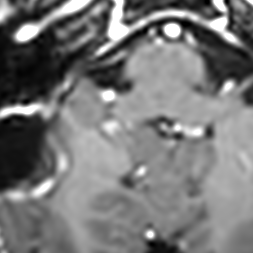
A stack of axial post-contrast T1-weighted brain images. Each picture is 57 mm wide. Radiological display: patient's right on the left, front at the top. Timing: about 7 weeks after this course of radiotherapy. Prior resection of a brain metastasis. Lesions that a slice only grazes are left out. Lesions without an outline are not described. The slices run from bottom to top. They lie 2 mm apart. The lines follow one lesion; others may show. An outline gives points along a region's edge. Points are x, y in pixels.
Slice 1: the lesion has no outline here.
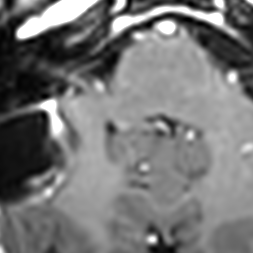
Slice 2: 8 × 4 mm, outline 53,105 66,121 66,132 57,141 50,137.
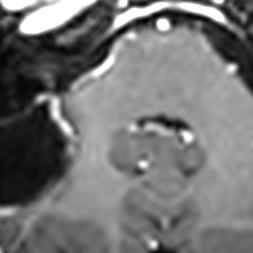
Slice 3: 10 × 4 mm, outline 53,96 60,98 65,114 73,123 72,135 60,134 51,119.
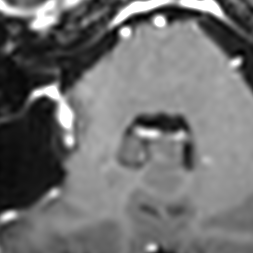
Slice 4: 14 mm long and up to 4 mm thick, outline 52,89 69,97 78,116 78,138 72,149 64,144.
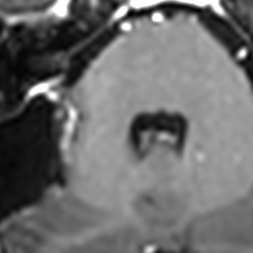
Slice 5: 12 mm long and up to 3 mm thick, faint, outline 68,104 78,107 78,133 73,152 65,156 60,151 60,133.
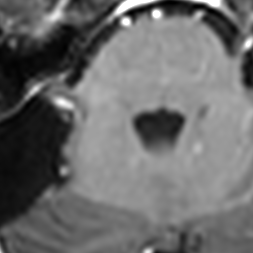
Slice 6: 5 × 4 mm, outline 55,94 68,95 74,107 56,109 50,100.
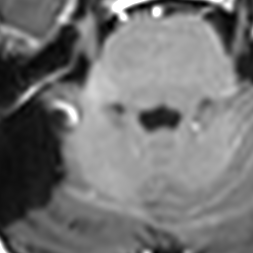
Slice 7: 7 × 4 mm, outline 54,100 75,104 78,107 77,121 71,122 67,115 54,109 51,104.
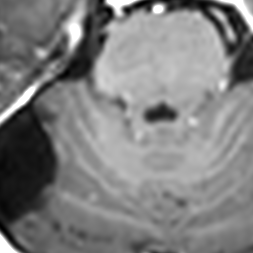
Slice 8: the lesion has no outline here.
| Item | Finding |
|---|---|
| Lesion | enhancing tissue at the site of surgery over the right cerebellar hemisphere |
| Size | 14 mm in the axial plane and 12 mm in height, 0.29 mL |